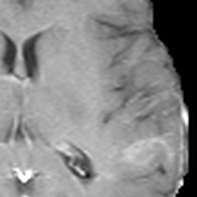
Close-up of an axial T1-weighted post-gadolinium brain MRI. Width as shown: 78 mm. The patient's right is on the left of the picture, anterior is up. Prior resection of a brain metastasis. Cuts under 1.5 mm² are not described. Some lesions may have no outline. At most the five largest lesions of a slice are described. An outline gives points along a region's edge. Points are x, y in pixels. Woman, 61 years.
- Outlined tissue at the site of surgery, 18 × 8 mm, lies in the left temporoparietal region. It barely stands out from the surrounding brain here. Position: outline 150,135 161,135 165,141 141,147 134,154 131,162 123,158 124,147 136,138 145,138.